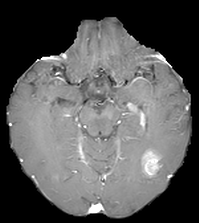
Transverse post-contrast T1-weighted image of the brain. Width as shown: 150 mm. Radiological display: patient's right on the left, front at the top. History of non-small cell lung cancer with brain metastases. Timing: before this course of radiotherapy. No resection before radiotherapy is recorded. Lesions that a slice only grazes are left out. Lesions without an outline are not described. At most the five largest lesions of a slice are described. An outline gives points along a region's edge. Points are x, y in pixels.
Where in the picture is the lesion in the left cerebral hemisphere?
Outline 149,148 160,151 163,155 161,162 164,164 164,167 159,171 156,176 154,176 151,179 147,179 142,174 140,158 143,152.
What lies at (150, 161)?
An enhancing lesion in the left cerebral hemisphere measures 24 × 19 mm.